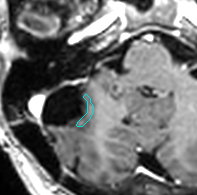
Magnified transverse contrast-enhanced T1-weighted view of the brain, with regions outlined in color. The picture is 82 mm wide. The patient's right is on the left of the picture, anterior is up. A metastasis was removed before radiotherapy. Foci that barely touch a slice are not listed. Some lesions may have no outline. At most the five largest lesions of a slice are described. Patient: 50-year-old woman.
Cyan: tumor.
{"lesion 1": "outlined tissue at the site of surgery over the right cerebellar hemisphere, 14 mm long and up to 3 mm thick, faint"}